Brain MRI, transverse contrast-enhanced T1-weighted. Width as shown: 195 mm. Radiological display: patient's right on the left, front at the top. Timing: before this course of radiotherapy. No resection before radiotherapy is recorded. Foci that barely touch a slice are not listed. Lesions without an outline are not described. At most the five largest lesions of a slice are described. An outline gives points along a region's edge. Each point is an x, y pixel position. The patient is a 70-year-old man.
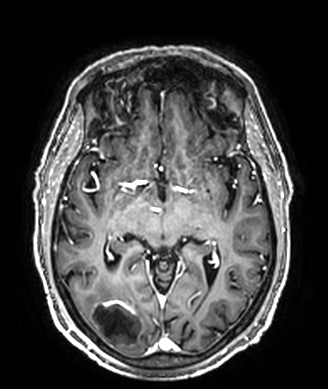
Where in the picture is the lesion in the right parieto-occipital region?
Outline 110,299 129,302 136,309 141,325 136,342 113,345 97,327 94,306.
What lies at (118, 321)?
In the right parieto-occipital region there is a largely necrotic metastasis, 33 × 25 mm. It is ring-enhancing with central necrosis.